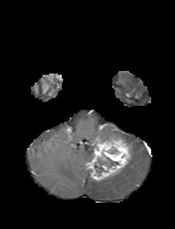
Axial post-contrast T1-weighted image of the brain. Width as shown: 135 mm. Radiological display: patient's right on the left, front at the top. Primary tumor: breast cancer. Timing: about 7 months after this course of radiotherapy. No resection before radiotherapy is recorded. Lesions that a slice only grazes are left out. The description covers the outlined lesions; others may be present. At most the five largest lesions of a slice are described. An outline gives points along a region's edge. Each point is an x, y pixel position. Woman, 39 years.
An enhancing metastasis, 40 × 33 mm, lies in the left cerebellar hemisphere. In the picture: outline 97,137 105,141 120,137 132,146 129,164 116,176 102,181 91,179 91,172 85,168 85,163 93,157 95,147 91,144.